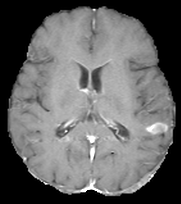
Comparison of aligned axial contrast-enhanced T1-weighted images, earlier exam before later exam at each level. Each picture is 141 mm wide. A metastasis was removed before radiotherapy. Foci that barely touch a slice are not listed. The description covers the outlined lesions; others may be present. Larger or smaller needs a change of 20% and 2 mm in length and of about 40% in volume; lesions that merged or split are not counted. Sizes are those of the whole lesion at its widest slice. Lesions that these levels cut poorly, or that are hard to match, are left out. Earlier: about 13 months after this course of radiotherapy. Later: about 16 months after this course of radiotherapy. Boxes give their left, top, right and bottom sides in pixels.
Level 1, earlier: enhancing tissue at the site of surgery in the left temporoparietal region, 21 mm, box left=146, top=122, right=170, bottom=135.
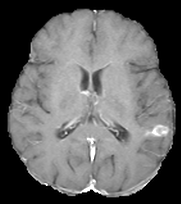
Level 1, later: the enhancing tissue at the operated site in the left temporoparietal region shows no clear change in size (21 mm, previously 21 mm), box left=144, top=124, right=169, bottom=138.
Among the lesions described: one stable.